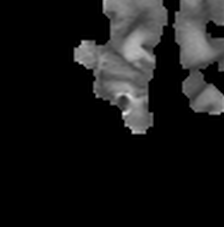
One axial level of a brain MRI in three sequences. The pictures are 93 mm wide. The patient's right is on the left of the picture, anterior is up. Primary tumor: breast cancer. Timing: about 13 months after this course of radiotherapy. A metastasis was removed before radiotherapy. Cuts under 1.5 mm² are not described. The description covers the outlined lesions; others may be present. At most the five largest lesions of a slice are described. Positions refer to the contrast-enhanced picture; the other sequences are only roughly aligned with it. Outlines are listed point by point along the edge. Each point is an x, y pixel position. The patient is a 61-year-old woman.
Pre-contrast T1-weighted image.
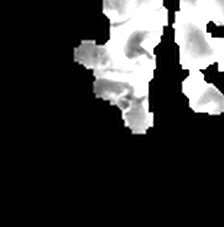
T2-weighted image.
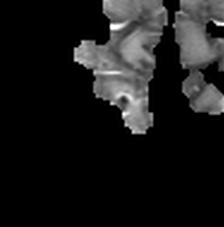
Post-contrast T1-weighted image.
Findings: There is a poorly enhancing lesion in the right frontoparietal region, measuring 12 × 11 mm. In the picture: outline 117,91 129,91 136,100 136,105 132,107 129,117 125,120 122,119 123,111 119,104 110,104 113,93.
Impression: Poorly enhancing lesion in the right frontoparietal region.